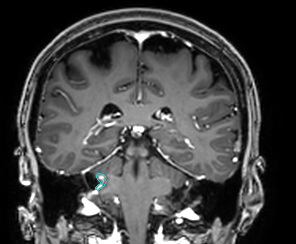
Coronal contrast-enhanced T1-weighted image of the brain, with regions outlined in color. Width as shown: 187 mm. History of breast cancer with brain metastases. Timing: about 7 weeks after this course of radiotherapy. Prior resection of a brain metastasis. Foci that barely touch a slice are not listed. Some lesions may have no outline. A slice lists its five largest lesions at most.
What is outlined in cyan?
Enhancing tissue at the site of surgery over the right cerebellar hemisphere measures 10 mm long and up to 4 mm thick.